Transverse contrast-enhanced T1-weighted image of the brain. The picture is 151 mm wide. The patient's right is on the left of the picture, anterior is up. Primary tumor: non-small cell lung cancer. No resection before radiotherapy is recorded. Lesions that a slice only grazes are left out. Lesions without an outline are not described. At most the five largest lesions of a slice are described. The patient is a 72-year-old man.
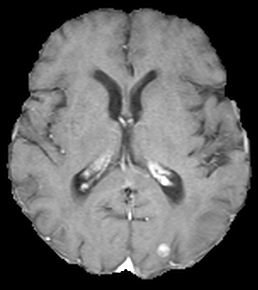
In the left parieto-occipital region there is an enhancing nodule, 10 × 9 mm.